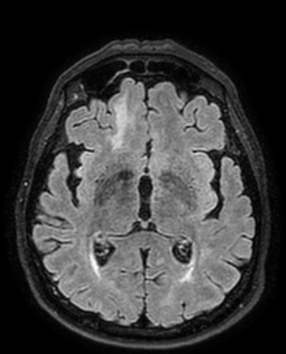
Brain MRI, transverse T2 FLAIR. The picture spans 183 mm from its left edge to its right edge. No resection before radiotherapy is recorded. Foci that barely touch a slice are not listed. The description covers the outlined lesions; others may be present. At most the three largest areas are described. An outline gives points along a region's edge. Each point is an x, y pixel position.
- Edema of 39 × 16 mm is seen at this level, with no outlined lesion in it. Extent of the bright signal: outline (125, 91) (129, 92) (129, 107) (134, 119) (128, 129) (128, 145) (125, 149) (117, 151) (109, 146) (107, 136) (115, 131) (112, 104).